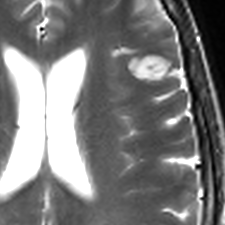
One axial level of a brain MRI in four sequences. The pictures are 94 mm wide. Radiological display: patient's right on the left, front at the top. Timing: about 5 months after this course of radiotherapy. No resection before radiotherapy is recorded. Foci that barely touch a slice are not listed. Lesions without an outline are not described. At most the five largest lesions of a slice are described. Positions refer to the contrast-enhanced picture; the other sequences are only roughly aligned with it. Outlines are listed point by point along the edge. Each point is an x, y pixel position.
T2-weighted image.
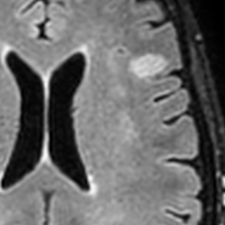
T2 FLAIR image.
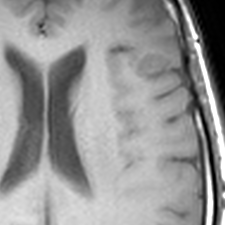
Pre-contrast T1-weighted image.
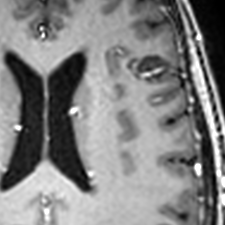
Contrast-enhanced T1-weighted image.
- In the left frontal lobe there is a metastasis, 10 × 4 mm. Bright T2/FLAIR signal (edema or treatment change) of 17 × 11 mm surrounds it. Position: outline (158, 67) (162, 67) (163, 71) (154, 78) (141, 75) (145, 71) (151, 71).